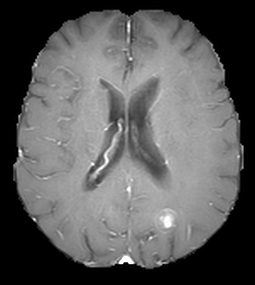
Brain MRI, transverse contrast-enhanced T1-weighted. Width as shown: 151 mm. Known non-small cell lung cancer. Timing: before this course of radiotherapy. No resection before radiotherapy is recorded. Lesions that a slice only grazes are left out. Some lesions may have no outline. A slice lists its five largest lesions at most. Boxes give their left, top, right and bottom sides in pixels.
- In the left parietal lobe there is an enhancing lesion, 16 × 14 mm. Location in the picture: box left=155, top=208, right=178, bottom=234.